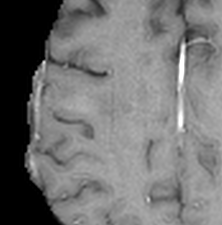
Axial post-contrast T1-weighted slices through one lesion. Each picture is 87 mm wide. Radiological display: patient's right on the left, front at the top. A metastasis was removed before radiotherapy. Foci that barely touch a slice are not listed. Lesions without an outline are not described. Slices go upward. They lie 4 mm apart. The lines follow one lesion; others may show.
Slice 1: the lesion has no outline here.
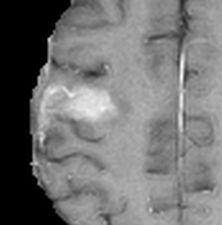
Slice 2: 30 × 20 mm.
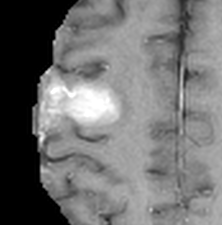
Slice 3: 32 × 22 mm.
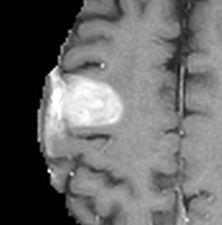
Slice 4: 36 × 29 mm.
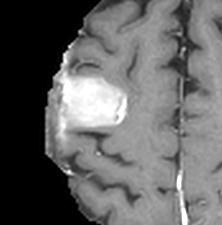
Slice 5: 28 × 24 mm.
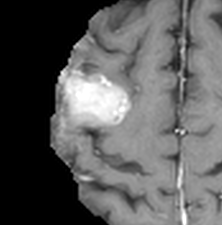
Slice 6: 29 × 23 mm.
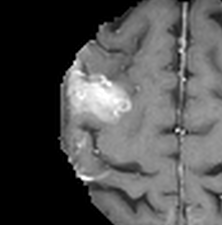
Slice 7: 28 × 18 mm.
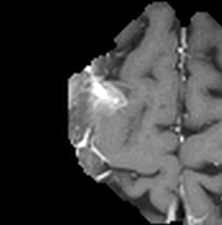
Slice 8: 19 × 13 mm.
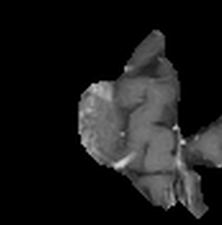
Slice 9: 8 × 8 mm.
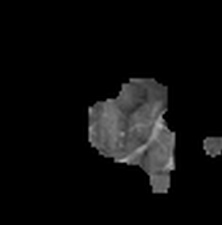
Slice 10: the lesion has no outline here.
The images show enhancing tissue at the operated site in the right frontoparietal region. Overall size: 36 × 29 mm axially, 33 mm craniocaudally; volume 11 mL.